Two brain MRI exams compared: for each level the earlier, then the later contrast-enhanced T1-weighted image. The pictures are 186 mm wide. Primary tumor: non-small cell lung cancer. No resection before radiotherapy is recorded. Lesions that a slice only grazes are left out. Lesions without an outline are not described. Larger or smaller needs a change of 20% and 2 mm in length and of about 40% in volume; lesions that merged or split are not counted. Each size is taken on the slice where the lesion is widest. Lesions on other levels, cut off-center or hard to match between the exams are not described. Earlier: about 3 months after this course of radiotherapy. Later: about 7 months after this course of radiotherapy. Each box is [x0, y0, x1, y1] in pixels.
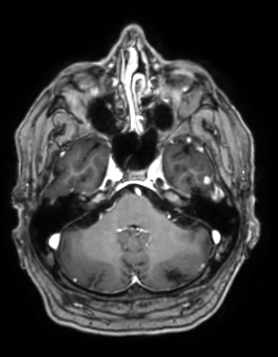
Level 1, earlier: lesion at the surface of the left temporal region, 10 mm, box [202, 176, 212, 185].
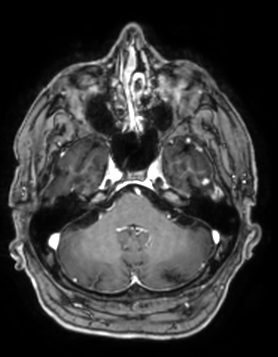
Level 1, later: the lesion at the surface of the left temporal region measures 8 mm against 10 mm before (volume 0.17 to 0.13 mL), box [200, 177, 211, 186].
{"outlined metastases": "1 earlier, 1 later", "their volume": "0.17 to 0.13 mL"}